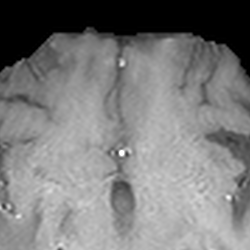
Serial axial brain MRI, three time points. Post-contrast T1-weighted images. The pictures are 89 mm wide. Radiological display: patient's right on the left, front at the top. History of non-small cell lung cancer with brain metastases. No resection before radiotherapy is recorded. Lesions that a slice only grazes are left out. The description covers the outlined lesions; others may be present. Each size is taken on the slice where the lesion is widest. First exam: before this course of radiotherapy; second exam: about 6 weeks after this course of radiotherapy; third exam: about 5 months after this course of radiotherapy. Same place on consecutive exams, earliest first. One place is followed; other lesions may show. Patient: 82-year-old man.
First exam: no lesion outlined at this place.
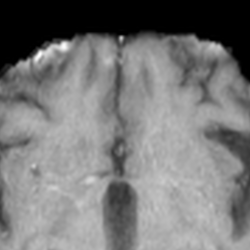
Second exam: no lesion outlined at this place.
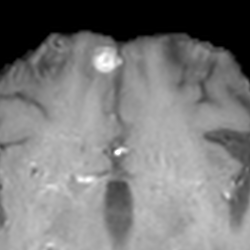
Third exam: 11 × 10 mm, 0.48 mL.
Target: a metastasis in the right frontal lobe. On the second exam, it has no outline yet. On the third exam, it is new, measuring 11 mm.